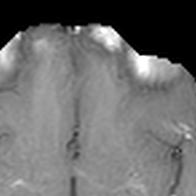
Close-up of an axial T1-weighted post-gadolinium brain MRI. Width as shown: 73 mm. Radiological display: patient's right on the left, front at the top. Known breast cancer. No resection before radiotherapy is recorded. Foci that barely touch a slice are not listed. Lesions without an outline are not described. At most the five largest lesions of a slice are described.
Findings: A metastatic lesion, 14 × 9 mm, lies in the left frontal lobe.
Impression: Enhancing metastasis in the left frontal lobe.